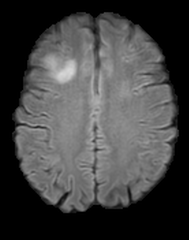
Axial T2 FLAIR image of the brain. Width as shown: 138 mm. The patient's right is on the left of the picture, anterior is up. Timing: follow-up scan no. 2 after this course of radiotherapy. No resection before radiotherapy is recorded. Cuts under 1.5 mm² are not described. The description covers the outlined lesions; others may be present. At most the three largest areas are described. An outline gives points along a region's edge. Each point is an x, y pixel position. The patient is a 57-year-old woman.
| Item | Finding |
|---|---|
| Edema 1 | 28 × 22 mm in the right frontal lobe; outline 49,53 66,60 72,58 76,61 78,70 69,82 58,85 48,77 50,72 42,65 41,59, except outline 59,61 65,63 68,67 63,72 59,72 55,67 55,64 |